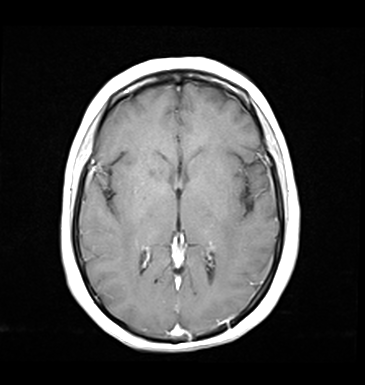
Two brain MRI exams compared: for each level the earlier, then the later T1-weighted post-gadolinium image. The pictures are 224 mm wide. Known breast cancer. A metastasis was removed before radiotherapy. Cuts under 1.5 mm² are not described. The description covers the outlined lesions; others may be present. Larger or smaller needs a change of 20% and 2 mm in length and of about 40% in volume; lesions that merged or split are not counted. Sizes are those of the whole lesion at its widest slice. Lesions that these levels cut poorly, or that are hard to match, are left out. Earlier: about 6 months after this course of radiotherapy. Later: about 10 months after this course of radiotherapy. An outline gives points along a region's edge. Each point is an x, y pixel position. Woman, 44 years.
Level 1, earlier: no lesion outlined.
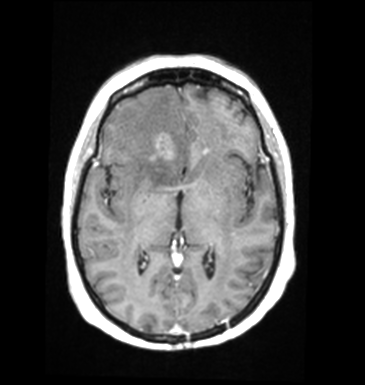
Level 1, later: the lesion in the right cerebral hemisphere is visible now (22 mm) and was not on the earlier exam, outline 159,131 166,131 170,134 176,148 176,155 169,161 159,158 155,163 151,163 148,158 155,151 153,136; the lesion in the left cerebral hemisphere is new, measuring 6 mm, outline 205,146 209,147 210,152 206,156 203,156 201,151.
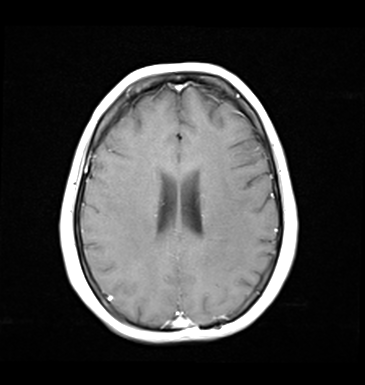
Level 2, earlier: no lesion outlined.
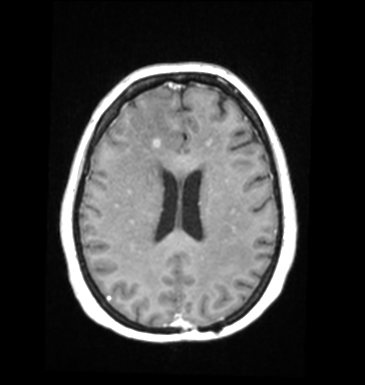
Level 2, later: the lesion in the left frontal lobe was not there before and measures 7 mm, outline 208,138 213,138 214,142 207,149 203,142.
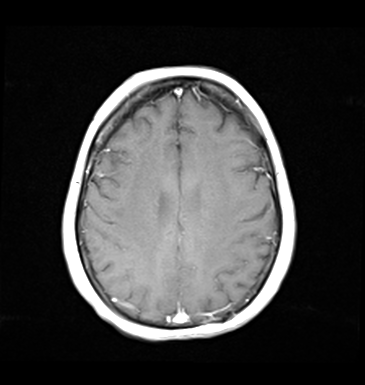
Level 3, earlier: no lesion outlined.
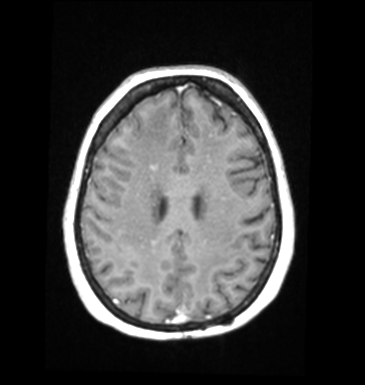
Level 3, later: the lesion in the right frontal lobe is new, measuring 6 mm, outline 154,163 158,164 158,168 155,171 152,171 149,167.
Among the lesions described: three new and one newly visible.